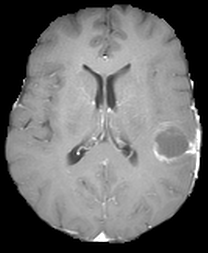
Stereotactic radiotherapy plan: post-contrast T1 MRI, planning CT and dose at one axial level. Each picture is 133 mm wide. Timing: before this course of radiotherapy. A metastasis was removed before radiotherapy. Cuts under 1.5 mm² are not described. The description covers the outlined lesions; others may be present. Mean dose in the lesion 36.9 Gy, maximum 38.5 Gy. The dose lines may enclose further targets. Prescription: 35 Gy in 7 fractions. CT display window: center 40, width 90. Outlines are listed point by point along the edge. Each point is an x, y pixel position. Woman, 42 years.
Outlined tissue at the site of surgery in the left cerebral hemisphere measures 29 × 26 mm. Its center does not enhance. In the picture: outline 165,121 178,125 187,134 195,145 194,154 190,153 170,162 156,159 153,153 153,135 160,127 159,124.
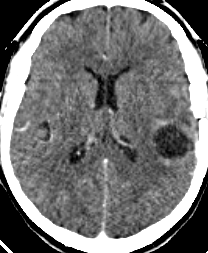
Planning CT at the same level.
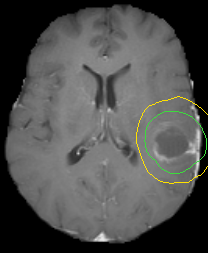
MRI with isodose lines: the green line is the prescription dose and the yellow line half of it.
Findings: On this slice all or nearly all of the lesion lies inside the prescription line. The prescription dose covers 99% of the lesion's volume.